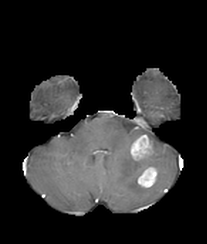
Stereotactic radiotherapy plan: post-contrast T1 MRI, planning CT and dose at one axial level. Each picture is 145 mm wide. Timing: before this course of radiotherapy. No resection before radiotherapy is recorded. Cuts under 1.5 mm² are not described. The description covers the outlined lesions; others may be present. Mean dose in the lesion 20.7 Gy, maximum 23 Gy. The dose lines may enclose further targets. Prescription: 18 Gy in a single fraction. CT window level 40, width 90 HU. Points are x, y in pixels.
In the left cerebellar hemisphere there is a metastatic lesion, 19 × 14 mm. Location in the picture: (146, 179).
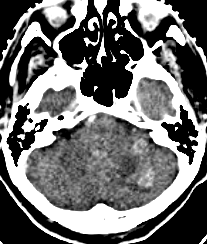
Planning CT at the same level.
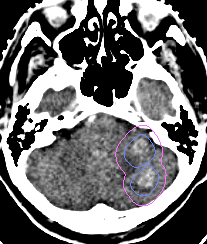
CT with isodose lines: the blue line is the prescription dose and the magenta line half of it.
The prescription line encloses all or nearly all of the lesion on this slice. The prescription dose covers 92% of the lesion's volume. The prescription dose also covers another lesion in the left cerebellar hemisphere.